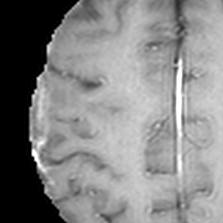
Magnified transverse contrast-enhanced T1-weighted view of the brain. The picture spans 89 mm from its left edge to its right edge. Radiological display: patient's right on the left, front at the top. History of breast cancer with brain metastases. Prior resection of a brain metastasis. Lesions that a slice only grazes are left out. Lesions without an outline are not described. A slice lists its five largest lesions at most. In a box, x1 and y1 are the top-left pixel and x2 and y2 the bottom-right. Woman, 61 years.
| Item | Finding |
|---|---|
| Lesion 1 | outlined tissue at the site of surgery over the right frontoparietal region, 22 × 7 mm, faint; box x1=34 y1=89 x2=47 y2=144 |